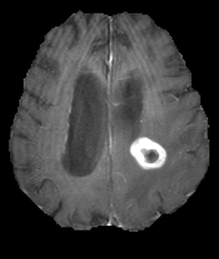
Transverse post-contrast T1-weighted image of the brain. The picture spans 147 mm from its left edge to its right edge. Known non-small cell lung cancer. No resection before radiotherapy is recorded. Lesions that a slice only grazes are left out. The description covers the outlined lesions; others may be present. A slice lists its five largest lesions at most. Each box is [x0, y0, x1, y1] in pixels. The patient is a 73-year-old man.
A metastasis, 28 × 24 mm, lies in the left frontoparietal region. In the picture: box [129, 135, 168, 171].